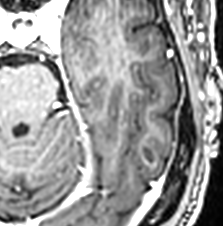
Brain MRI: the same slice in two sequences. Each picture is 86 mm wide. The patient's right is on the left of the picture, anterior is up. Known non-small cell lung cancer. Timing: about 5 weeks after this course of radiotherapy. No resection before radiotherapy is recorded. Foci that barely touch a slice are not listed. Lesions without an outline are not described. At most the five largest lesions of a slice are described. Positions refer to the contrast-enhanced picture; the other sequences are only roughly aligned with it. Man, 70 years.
Post-contrast T1-weighted image.
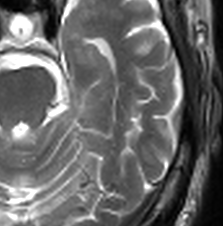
T2-weighted image.
- A ring-enhancing metastasis, 11 × 6 mm, lies in the left temporal lobe. It is ring-enhancing with central necrosis.